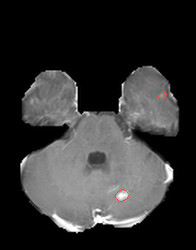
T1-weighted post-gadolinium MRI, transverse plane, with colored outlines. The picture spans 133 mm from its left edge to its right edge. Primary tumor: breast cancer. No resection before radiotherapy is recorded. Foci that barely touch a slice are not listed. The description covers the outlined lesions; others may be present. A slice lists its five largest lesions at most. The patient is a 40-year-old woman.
Red: tumor.
In the left cerebellar hemisphere there is an enhancing metastasis, 9 × 7 mm. A poorly enhancing lesion in the left temporal lobe measures 5 × 5 mm.